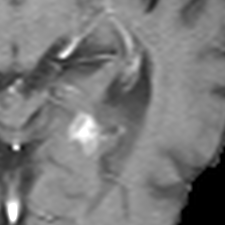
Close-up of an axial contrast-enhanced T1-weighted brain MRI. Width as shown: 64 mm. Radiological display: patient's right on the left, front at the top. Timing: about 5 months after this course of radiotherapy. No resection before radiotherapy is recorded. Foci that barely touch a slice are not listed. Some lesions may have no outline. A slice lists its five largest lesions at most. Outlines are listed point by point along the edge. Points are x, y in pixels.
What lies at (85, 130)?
In the left temporo-occipital region there is an enhancing metastasis, 13 × 11 mm.
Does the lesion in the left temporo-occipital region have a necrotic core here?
No necrotic core is outlined in it.